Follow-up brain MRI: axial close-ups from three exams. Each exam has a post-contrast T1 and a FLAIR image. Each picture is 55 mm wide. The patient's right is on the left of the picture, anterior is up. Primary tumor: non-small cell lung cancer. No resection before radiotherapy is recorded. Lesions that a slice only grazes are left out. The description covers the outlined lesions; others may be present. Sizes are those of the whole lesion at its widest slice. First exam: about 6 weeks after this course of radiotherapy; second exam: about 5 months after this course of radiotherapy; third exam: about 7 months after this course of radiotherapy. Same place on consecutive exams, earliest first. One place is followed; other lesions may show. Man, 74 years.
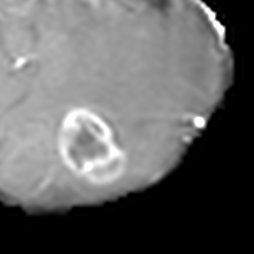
First exam: 20 × 14 mm, 2.3 mL.
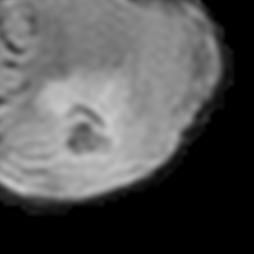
First exam, FLAIR: edema 16 × 6 mm at this level, 0.55 mL in all.
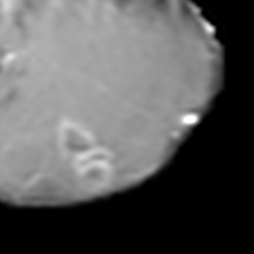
Second exam: 18 × 10 mm, 1.1 mL, faint.
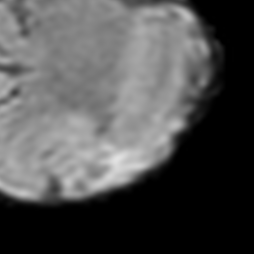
Second exam, FLAIR: edema 11 × 8 mm at this level, 0.35 mL in all.
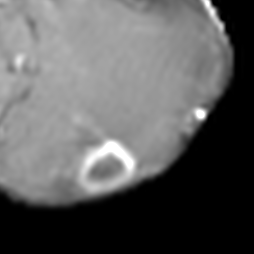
Third exam: 13 × 10 mm, 0.93 mL.
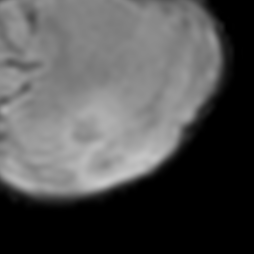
Third exam, FLAIR: edema 7 × 5 mm at this level, 0.34 mL in all.
- The images follow a metastasis in the left cerebellar hemisphere.
- On the second exam, it measures 18 mm, previously 20 mm (volume 2.3 to 1.1 mL).
- On the third exam, it measures 13 mm, previously 18 mm (volume 1.1 to 0.93 mL).